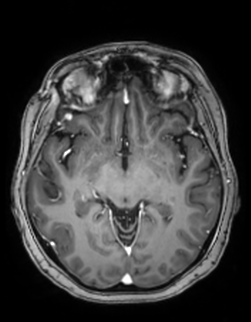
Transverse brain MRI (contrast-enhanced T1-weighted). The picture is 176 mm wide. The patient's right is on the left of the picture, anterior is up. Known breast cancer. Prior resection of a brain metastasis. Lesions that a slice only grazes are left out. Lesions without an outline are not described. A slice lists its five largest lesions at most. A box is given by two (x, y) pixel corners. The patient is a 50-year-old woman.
- Two lesions are outlined on this slice.
- At the surface of the right frontal region there is an enhancing metastasis, 8 × 7 mm. Position: box (63, 112)-(74, 122).
- In the paramedian frontal region there is a metastatic lesion, 8 × 6 mm. Location in the picture: box (122, 96)-(131, 107).